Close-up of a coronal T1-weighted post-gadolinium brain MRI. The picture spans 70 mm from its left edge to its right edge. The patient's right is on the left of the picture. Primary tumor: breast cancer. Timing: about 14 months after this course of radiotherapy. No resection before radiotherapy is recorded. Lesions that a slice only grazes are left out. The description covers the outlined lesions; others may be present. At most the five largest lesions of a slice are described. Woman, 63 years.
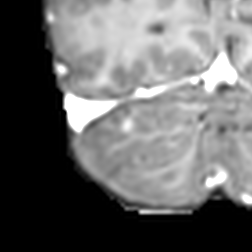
An enhancing nodule near the tentorium on the right measures 5 × 5 mm.